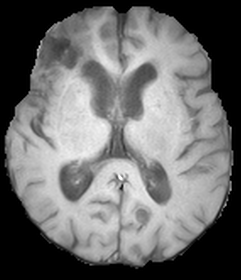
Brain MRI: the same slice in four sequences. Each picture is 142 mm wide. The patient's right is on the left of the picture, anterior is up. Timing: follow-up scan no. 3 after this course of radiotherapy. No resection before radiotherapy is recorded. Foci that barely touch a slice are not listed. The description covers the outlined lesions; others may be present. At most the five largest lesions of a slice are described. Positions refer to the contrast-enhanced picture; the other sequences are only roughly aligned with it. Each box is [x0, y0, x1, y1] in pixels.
Unenhanced T1-weighted image.
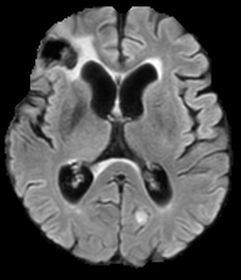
FLAIR image.
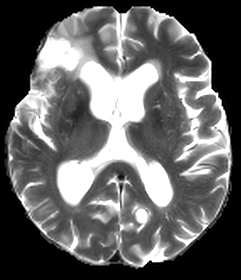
T2-weighted image.
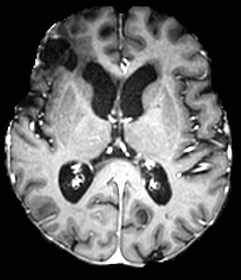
T1-weighted post-gadolinium image.
There is a largely non-enhancing lesion in the left parieto-occipital region, measuring 13 × 11 mm. No surrounding edema is seen on this slice. Position: box [133, 206, 151, 227].